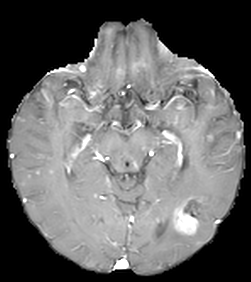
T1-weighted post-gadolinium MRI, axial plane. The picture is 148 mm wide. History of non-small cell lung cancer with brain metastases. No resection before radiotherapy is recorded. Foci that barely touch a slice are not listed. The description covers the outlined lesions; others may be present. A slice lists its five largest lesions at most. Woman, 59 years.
An enhancing lesion, 21 × 7 mm, lies in the left cerebral hemisphere.